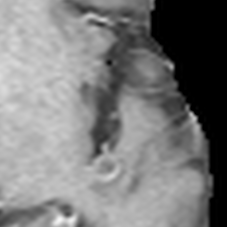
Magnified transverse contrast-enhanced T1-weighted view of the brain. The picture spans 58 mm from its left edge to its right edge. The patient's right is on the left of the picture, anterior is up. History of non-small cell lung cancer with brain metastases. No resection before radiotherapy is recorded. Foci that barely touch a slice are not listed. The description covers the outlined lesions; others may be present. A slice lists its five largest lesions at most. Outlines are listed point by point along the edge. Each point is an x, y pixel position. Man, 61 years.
A faint lesion in the left temporo-insular region measures 9 × 7 mm. In the picture: outline 109,155 123,160 123,177 110,182 94,178 89,167.